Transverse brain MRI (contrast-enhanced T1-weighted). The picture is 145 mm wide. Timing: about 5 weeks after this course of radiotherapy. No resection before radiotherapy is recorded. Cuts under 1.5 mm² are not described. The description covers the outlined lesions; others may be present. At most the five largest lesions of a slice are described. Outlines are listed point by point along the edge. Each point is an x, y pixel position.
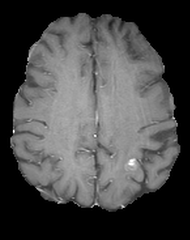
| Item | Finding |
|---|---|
| Lesion 1 | metastatic lesion in the left parietal lobe, 12 × 8 mm, small non-enhancing parts; outline 132,158 137,159 138,167 134,170 127,171 124,166 |